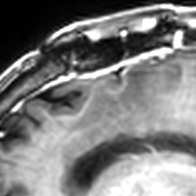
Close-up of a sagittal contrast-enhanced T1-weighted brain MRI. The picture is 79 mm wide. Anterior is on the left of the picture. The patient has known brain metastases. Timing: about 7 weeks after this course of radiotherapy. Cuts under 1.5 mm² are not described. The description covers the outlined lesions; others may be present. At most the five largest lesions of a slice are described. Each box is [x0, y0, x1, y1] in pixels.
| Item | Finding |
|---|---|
| Lesion 1 | lesion in the right frontal lobe, 23 × 19 mm, faint; box [106, 81, 160, 123] |